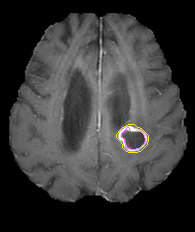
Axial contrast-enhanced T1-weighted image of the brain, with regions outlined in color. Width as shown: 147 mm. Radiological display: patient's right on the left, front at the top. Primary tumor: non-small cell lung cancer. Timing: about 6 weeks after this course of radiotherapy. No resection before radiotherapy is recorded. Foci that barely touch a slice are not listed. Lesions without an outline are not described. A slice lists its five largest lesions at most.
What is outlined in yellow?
In the left frontoparietal region there is a ring-enhancing metastasis, 24 × 21 mm. It is ring-enhancing with central necrosis.
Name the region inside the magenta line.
The necrotic core, 18 × 15 mm.